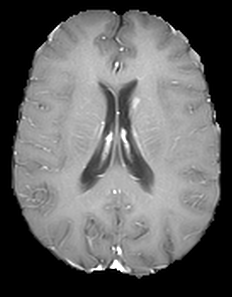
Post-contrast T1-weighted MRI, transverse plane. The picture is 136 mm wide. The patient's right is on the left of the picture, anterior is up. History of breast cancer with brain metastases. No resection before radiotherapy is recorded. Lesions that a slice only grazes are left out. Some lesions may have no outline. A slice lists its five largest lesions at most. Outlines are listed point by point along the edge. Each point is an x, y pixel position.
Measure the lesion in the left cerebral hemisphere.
About 8 × 5 mm.
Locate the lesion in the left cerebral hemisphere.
Outline 138,96 141,97 141,101 139,105 136,108 133,108 132,107 132,100 133,98 135,98.